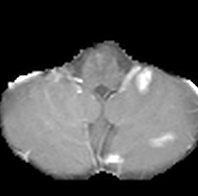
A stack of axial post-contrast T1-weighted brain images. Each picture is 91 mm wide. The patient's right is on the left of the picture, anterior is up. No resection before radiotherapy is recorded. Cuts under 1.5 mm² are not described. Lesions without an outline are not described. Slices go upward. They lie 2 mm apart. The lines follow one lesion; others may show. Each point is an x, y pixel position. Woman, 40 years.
Slice 1: the lesion has no outline here.
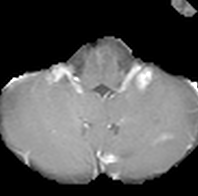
Slice 2: 9 × 6 mm, (58, 71).
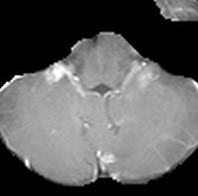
Slice 3: 11 × 10 mm, (52, 75).
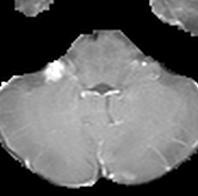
Slice 4: 11 × 9 mm, (52, 72).
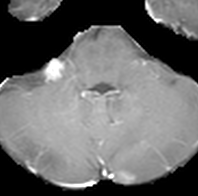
Slice 5: 13 × 11 mm, (54, 71).
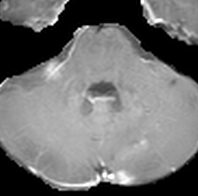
Slice 6: 10 × 8 mm in two parts, parts at (52, 64) and (57, 75).
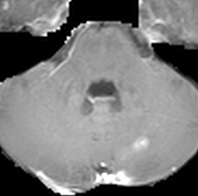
Slice 7: the lesion has no outline here.
The images show a metastatic lesion in the right cerebellar hemisphere. Overall size: 13 × 11 mm axially, 11 mm craniocaudally; volume 0.63 mL.